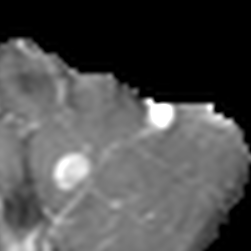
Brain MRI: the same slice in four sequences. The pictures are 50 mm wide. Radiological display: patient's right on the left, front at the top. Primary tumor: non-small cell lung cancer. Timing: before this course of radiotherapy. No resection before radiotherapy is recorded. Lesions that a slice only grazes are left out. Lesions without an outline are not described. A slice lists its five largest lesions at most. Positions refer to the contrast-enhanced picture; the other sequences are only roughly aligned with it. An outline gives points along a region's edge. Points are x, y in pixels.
T1-weighted post-gadolinium image.
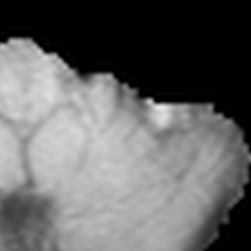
Pre-contrast T1-weighted image.
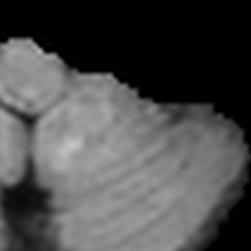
FLAIR image.
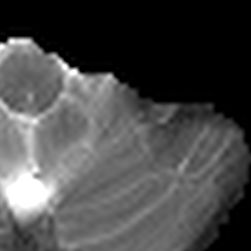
T2-weighted image.
- In the left medial cerebellum there is an enhancing lesion, 9 × 8 mm. Surrounding edema measures 17 × 10 mm on this slice. In the picture: outline (70, 149) (86, 154) (93, 172) (72, 193) (62, 194) (54, 188) (48, 172) (55, 158).